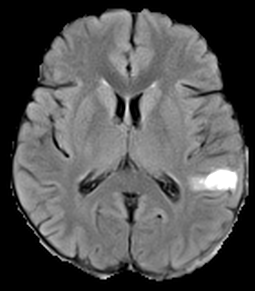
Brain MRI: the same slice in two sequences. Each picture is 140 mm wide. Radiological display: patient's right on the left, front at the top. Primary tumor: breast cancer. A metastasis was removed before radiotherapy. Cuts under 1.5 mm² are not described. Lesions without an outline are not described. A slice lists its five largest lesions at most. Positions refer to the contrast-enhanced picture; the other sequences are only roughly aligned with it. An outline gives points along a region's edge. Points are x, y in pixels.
FLAIR image.
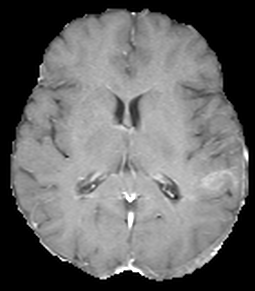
Post-contrast T1-weighted image.
- There is outlined tissue at the site of surgery in the left temporoparietal region, measuring 18 × 8 mm. Its enhancement is faint at this level. T2/FLAIR-bright signal of 11 × 8 mm, in keeping with edema, is outlined beside it. In the picture: outline (221, 168) (229, 168) (232, 172) (230, 174) (223, 174) (221, 176) (214, 177) (210, 181) (207, 188) (201, 184) (201, 178) (203, 176) (211, 170) (218, 170).